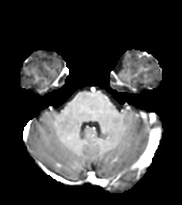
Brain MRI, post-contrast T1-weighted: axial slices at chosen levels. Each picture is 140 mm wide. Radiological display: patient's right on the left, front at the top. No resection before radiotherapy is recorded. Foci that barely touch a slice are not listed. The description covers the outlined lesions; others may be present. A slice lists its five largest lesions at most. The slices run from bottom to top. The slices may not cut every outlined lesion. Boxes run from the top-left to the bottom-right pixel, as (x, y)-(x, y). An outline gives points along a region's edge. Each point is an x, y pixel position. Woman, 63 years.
Slice 1: Enhancing lesion near the tentorium on the right, 5 × 4 mm.
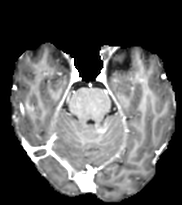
Slice 2: Enhancing metastasis in the left temporal lobe, 4 mm.
Number of metastases: two; total tumor volume 0.11 mL. The largest by volume lies near the tentorium on the right and measures 5 × 4 mm.